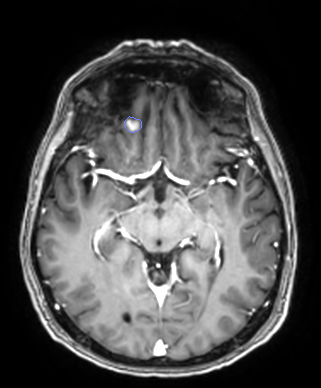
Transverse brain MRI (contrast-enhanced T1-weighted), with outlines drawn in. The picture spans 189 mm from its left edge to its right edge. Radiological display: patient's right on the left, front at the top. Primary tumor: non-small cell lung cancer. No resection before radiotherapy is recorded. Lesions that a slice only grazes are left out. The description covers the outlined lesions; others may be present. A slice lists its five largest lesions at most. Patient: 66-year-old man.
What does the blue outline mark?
An enhancing metastasis in the right frontal lobe measures 10 × 8 mm.